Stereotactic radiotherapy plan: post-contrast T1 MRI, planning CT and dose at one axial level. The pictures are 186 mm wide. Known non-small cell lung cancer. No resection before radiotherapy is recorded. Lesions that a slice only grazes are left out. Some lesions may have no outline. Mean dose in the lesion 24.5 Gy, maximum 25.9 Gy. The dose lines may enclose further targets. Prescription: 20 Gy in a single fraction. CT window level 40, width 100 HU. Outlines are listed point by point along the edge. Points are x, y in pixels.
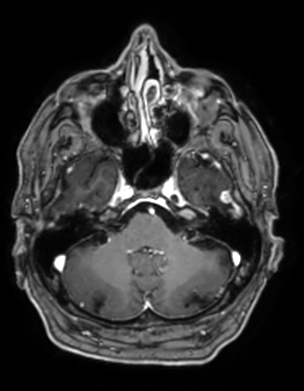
An enhancing nodule, 9 × 8 mm, lies in the left temporal lobe. Location in the picture: outline 222,191 230,191 232,197 232,200 225,204 220,200 220,193.
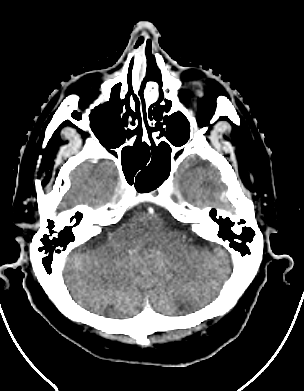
Planning CT at the same level.
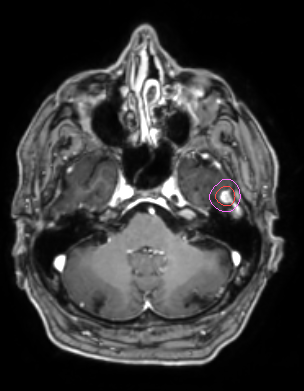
MRI with isodose lines: the red line is the prescription dose and the magenta line half of it.
The prescription line encloses all or nearly all of the lesion on this slice. The prescription dose covers 100% of the lesion's volume. The half-dose line encloses 20 × 19 mm on this slice.